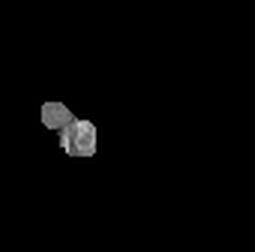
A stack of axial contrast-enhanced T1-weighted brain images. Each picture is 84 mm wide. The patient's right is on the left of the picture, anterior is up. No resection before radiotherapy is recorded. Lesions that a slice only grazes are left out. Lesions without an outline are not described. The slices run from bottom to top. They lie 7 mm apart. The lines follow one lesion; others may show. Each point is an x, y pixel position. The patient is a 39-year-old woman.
Slice 1: 13 × 12 mm, (77, 139).
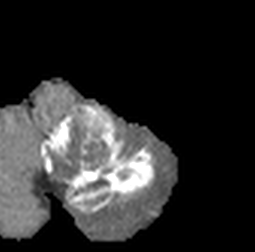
Slice 2: 40 × 35 mm, with a necrotic core, (82, 153).
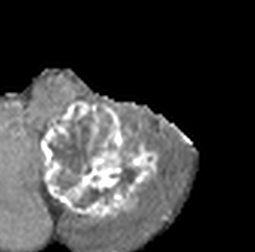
Slice 3: 40 × 38 mm, with a necrotic core, (90, 166).
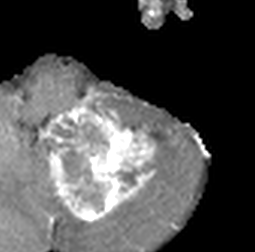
Slice 4: 42 × 38 mm, with a necrotic core, (96, 163).
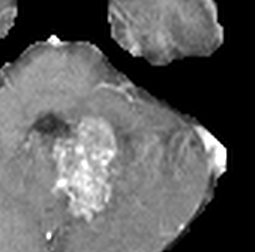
Slice 5: 35 × 22 mm, (85, 163).
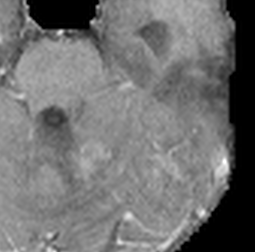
Slice 6: 14 × 11 mm, faint, (94, 150).
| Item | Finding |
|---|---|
| Lesion | enhancing metastasis in the left cerebellar hemisphere |
| Size | 42 × 38 mm axial, 37 mm high, 25 mL |
| Necrotic core | 12% |